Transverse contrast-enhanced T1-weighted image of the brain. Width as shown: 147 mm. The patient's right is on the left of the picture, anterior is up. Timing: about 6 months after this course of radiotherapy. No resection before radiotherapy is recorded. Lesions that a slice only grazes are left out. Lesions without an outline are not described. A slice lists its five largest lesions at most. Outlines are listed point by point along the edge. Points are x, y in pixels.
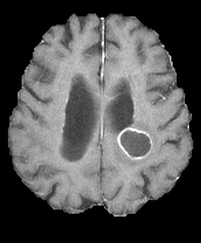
{"lesion 1": "lesion in the left frontoparietal region, 28 × 25 mm, rim-enhancing; outline 133,126 149,133 154,144 152,152 142,160 127,158 116,142 123,129"}